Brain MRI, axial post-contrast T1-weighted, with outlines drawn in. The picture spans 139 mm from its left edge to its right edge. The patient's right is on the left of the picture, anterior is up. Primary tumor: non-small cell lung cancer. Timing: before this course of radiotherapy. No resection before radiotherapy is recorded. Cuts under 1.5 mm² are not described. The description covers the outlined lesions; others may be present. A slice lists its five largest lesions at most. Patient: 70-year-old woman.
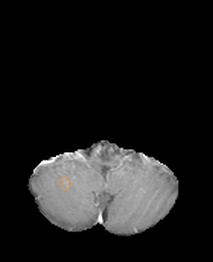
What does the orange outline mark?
A faint lesion in the right cerebellar hemisphere measures 8 × 7 mm.